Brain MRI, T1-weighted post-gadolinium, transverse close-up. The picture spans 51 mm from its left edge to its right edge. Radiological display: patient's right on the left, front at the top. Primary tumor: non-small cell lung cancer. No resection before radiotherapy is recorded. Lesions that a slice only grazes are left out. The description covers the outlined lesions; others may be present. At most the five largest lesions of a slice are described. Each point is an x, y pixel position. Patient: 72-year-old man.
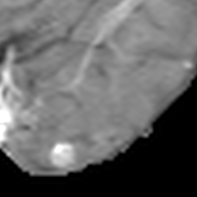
{"lesion 1": "enhancing lesion at the surface of the left occipital lobe, 8 × 8 mm; (61, 155)"}